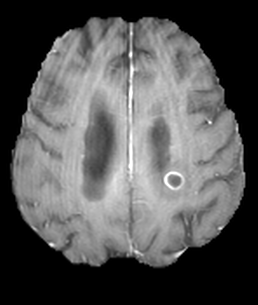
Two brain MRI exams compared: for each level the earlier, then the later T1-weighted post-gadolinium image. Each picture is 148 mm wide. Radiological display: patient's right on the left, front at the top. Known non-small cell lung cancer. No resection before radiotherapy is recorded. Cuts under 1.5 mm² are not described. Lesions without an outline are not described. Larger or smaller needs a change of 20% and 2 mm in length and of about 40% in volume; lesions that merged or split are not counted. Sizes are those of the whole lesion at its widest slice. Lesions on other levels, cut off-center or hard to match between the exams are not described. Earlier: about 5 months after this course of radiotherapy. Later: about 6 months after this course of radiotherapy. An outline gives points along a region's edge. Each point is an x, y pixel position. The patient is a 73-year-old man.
Level 1, earlier: lesion in the left frontoparietal region, 14 mm, outline 172,169 182,172 186,179 184,188 179,191 168,189 163,181 164,175.
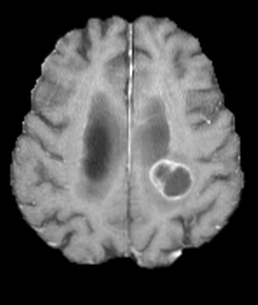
Level 1, later: the lesion in the left frontoparietal region has grown from 14 to 28 mm, outline 161,158 185,163 192,170 193,188 185,197 167,200 151,184 148,170.
Findings: Outlined metastases on the whole exam: one earlier, one now. Their volume is 9.4 mL, previously 1.4 mL. Among the lesions described: one larger.
Impression: Larger lesion in the left frontoparietal region.